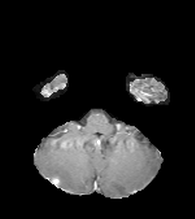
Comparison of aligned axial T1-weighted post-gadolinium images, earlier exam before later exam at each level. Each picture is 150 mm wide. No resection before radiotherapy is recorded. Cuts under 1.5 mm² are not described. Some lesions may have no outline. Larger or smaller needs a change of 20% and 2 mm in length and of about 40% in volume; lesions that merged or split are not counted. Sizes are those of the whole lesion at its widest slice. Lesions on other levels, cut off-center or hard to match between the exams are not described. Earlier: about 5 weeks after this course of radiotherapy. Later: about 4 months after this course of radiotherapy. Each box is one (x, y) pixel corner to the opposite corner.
Level 1, earlier: lesion in the right cerebellar hemisphere, 6 mm, box (52, 179) to (60, 184).
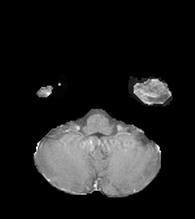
Level 1, later: the lesion in the right cerebellar hemisphere has no outline now; it measured 6 mm.
{"changes": "one no longer outlined"}